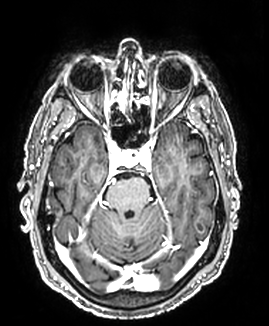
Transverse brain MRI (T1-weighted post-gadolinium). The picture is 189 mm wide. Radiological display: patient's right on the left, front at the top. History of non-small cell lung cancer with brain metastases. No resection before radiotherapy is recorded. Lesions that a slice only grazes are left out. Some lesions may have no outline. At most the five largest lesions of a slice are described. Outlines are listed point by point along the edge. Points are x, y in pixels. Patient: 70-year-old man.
- In the left temporal lobe there is a ring-enhancing lesion, 10 × 7 mm. It enhances as a rim around a necrotic center. In the picture: outline 196,221 201,221 204,224 204,225 206,228 206,231 203,234 200,234 196,230 196,229 194,226 194,223.